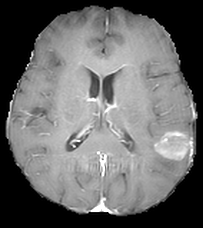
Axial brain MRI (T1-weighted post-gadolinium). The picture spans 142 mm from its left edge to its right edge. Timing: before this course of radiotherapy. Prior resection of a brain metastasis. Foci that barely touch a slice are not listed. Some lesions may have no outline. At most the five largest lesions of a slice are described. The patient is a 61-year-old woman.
{"lesion 1": "enhancing tissue at the operated site in the left parietal lobe, 14 × 7 mm"}